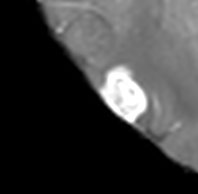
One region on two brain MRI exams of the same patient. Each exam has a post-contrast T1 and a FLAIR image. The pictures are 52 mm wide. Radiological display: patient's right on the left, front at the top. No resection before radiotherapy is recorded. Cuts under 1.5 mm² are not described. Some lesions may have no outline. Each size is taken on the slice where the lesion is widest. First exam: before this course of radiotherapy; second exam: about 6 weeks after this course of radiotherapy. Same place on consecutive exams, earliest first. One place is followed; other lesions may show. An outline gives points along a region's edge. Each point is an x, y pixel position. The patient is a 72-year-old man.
First exam: 17 × 14 mm, 1.9 mL, outline 118,63 131,67 151,95 148,114 131,125 105,104 98,87 106,70.
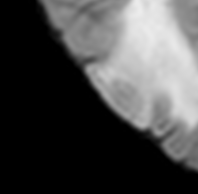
First exam, FLAIR: edema 39 × 30 mm at this level, 19 mL in all.
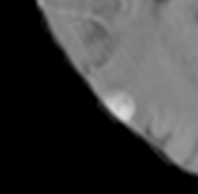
Second exam: 10 × 7 mm, 0.32 mL, outline 119,93 129,93 135,99 135,115 128,122 123,122 108,105 109,98.
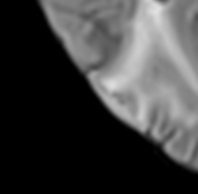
Second exam, FLAIR: edema 25 × 16 mm at this level, 1.0 mL in all.
A lesion in the right parieto-occipital region is followed. On the second exam, it decreased from 17 to 10 mm. Over the same time the edema decreased from 19 to 1.0 mL.